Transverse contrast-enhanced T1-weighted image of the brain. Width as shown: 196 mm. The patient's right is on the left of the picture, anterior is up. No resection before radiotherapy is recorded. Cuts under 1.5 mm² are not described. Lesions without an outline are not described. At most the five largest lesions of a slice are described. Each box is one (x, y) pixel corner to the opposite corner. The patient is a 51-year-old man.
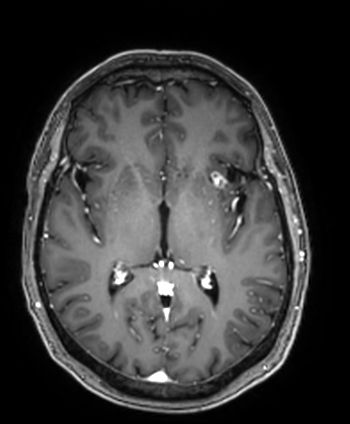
- An enhancing lesion, 12 × 8 mm, lies in the left subinsular region. It is partly non-enhancing, probably from necrosis. In the picture: box (210, 171) to (228, 189).